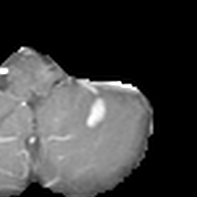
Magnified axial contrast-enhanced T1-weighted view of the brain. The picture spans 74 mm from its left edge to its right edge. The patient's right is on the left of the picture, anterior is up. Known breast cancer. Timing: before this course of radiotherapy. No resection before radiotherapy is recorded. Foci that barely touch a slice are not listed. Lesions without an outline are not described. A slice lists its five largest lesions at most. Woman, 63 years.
- In the left cerebellar hemisphere there is a metastasis, 12 × 8 mm.